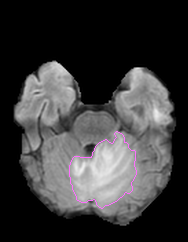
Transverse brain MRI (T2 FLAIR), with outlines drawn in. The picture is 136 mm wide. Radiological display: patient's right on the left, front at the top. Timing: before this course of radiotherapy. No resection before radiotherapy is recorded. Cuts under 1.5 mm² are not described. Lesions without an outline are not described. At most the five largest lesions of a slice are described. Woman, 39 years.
Magenta: edema.